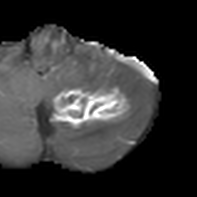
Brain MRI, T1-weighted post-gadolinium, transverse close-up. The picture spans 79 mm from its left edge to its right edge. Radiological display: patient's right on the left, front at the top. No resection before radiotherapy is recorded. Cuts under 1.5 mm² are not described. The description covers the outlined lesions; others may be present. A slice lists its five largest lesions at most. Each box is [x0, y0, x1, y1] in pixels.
There is an enhancing metastasis in the left cerebellar hemisphere, measuring 33 × 17 mm. It is partly non-enhancing, probably from necrosis. Location in the picture: box [51, 86, 132, 126].